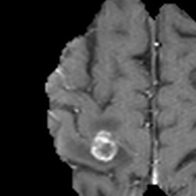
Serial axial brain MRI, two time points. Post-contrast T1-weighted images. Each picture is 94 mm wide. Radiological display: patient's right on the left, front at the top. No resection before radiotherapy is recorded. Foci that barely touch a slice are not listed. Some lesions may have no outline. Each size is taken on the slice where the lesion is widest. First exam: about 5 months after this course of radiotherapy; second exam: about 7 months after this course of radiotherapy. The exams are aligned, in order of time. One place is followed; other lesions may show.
First exam: 18 × 15 mm, 2.2 mL.
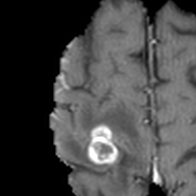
Second exam: 21 × 16 mm, 2.7 mL.
Findings: The images follow a metastasis in the right frontoparietal region. On the second exam, it measures 21 mm, previously 18 mm (volume 2.2 to 2.7 mL).